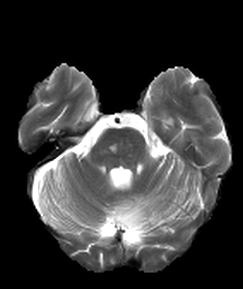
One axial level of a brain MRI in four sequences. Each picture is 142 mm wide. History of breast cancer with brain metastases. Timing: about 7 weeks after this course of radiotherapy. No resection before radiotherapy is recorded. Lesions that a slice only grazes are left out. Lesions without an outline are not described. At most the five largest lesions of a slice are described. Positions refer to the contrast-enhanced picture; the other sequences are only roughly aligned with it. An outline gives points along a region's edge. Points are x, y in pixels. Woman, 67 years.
T2-weighted image.
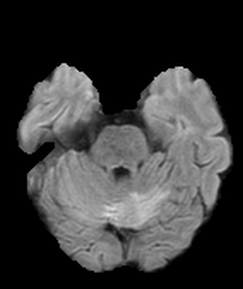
FLAIR image.
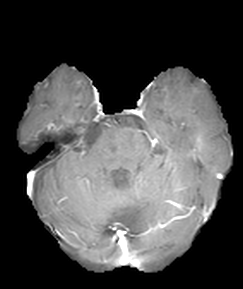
Post-contrast T1-weighted image.
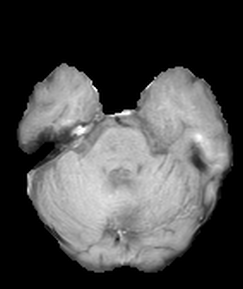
Pre-contrast T1-weighted image.
{"lesion 1": "faint lesion in the medial cerebellum, mostly on the left, 42 × 21 mm, no edema outlined; outline (151, 187) (167, 188) (170, 193) (159, 213) (140, 228) (114, 225) (103, 216) (103, 204)"}